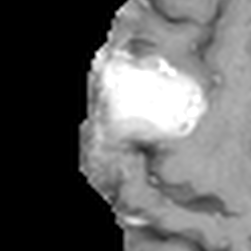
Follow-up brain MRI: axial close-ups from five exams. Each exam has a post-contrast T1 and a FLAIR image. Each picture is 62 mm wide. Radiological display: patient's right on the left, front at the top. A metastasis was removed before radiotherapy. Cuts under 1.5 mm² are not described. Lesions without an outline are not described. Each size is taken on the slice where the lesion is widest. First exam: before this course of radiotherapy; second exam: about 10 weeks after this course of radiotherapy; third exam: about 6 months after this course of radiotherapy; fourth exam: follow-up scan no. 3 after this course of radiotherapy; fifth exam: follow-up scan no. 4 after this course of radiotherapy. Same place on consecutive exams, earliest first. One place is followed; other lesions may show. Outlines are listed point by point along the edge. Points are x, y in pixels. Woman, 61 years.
First exam: 36 × 27 mm, 11 mL, outline (121, 50) (141, 61) (166, 59) (204, 84) (205, 111) (196, 131) (177, 144) (120, 137) (114, 113) (95, 89) (95, 74).
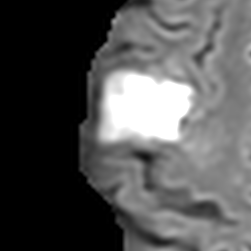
First exam, FLAIR: no edema outlined at this level.
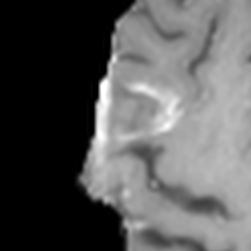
Second exam: 24 × 11 mm, 3.5 mL, faint, outline (122, 78) (183, 100) (182, 125) (137, 144) (114, 144) (111, 132), except outline (127, 94) (146, 96) (156, 114) (148, 117) (138, 108) (128, 106) (124, 101).
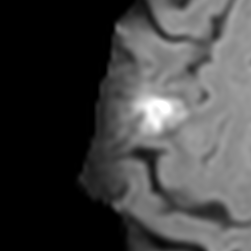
Second exam, FLAIR: no edema outlined at this level.
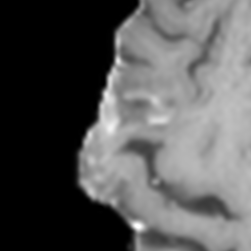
Third exam: 21 × 13 mm, 1.7 mL in two parts, faint, outline (122, 86) (153, 86) (180, 115) (145, 137) (102, 137) (102, 110), except outline (126, 100) (142, 100) (147, 105) (147, 114) (133, 127) (125, 123) (120, 113) (120, 106).
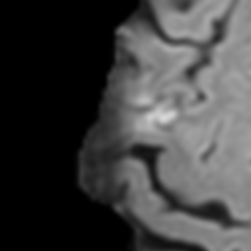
Third exam, FLAIR: edema 8 × 3 mm at this level, 5.6 mL in all.
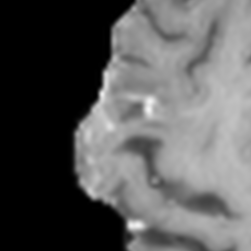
Fourth exam: 9 × 5 mm, 0.17 mL, outline (146, 99) (155, 100) (160, 106) (156, 118) (147, 125) (139, 115) (140, 105).
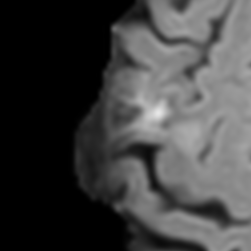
Fourth exam, FLAIR: edema 6 × 3 mm at this level, 5.6 mL in all.
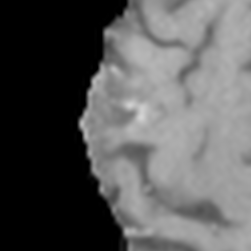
Fifth exam: 15 × 12 mm, 0.62 mL, faint, outline (110, 99) (140, 101) (151, 108) (147, 127) (133, 132) (116, 131) (111, 125) (111, 111) (107, 103).
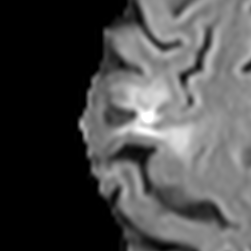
Fifth exam, FLAIR: edema 21 × 15 mm at this level, 6.9 mL in all.
{"lesion": "enhancing tissue at the operated site in the right frontoparietal region", "second exam": "is smaller: 24 mm, previously 36 mm (volume 11 to 3.5 mL)", "third exam": "has a volume of 1.7 mL, previously 3.5 mL", "fourth exam": "has a volume of 0.17 mL, previously 1.7 mL", "fifth exam": "has grown from 9 to 15 mm (volume 0.17 to 0.62 mL)"}